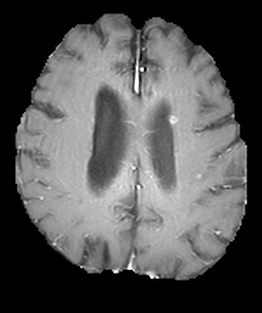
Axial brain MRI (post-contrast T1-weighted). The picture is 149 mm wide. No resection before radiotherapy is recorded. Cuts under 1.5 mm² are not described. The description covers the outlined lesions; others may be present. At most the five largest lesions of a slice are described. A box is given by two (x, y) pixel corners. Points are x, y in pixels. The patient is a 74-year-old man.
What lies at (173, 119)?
In the left frontal lobe there is an enhancing lesion, 6 × 6 mm.
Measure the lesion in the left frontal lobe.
About 6 × 6 mm.